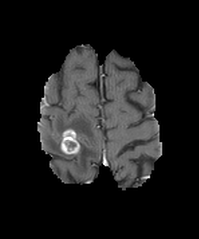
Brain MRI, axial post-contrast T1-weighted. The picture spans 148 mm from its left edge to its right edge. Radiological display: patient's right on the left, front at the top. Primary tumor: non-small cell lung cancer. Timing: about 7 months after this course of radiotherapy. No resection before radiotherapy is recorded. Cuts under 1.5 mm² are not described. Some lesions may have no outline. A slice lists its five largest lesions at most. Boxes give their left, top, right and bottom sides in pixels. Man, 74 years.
An enhancing lesion in the right frontoparietal region measures 20 × 16 mm. In the picture: box left=61, top=129, right=80, bottom=154.